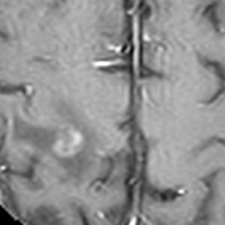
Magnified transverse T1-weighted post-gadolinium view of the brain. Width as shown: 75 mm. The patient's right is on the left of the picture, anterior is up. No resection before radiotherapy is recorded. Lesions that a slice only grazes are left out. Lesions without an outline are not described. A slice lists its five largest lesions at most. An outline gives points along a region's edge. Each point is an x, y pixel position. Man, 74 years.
- An enhancing metastasis, 12 × 11 mm, lies in the right frontoparietal region. In the picture: outline 64,124 75,126 87,140 76,154 59,158 53,154 53,140.